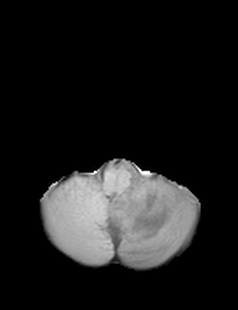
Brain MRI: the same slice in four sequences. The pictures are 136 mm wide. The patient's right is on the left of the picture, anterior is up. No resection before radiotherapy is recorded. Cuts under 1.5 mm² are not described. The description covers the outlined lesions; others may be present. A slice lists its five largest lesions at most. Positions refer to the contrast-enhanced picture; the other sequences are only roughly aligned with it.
Pre-contrast T1-weighted image.
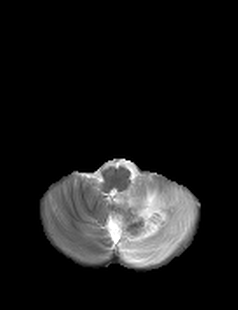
T2-weighted image.
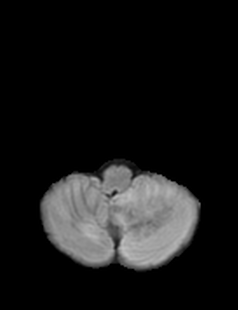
T2 FLAIR image.
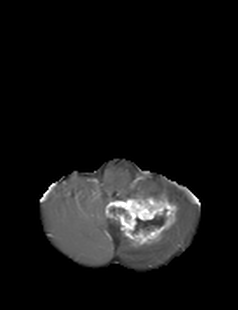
Contrast-enhanced T1-weighted image.
In the left cerebellar hemisphere there is an enhancing mass, 42 × 31 mm. A small part of it does not enhance. Surrounding edema measures 52 × 48 mm on this slice.